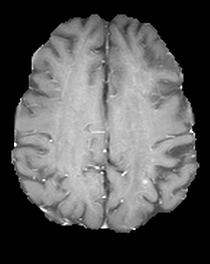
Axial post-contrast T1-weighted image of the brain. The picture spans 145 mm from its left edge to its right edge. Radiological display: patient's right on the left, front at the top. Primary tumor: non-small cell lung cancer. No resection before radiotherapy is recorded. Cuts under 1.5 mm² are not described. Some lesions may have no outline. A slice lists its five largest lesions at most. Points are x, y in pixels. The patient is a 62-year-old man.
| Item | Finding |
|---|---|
| Lesion 1 | faint lesion in the left parietal lobe, 9 × 5 mm; (144, 183) |